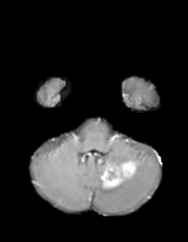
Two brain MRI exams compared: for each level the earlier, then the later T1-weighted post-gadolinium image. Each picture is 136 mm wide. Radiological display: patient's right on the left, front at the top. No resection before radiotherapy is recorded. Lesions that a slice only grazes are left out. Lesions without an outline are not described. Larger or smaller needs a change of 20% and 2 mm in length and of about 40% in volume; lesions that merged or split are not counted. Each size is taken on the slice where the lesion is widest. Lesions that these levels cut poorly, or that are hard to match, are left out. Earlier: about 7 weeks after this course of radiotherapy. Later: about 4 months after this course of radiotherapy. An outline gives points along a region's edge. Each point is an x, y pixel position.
Level 1, earlier: lesion in the left cerebellar hemisphere, 33 mm.
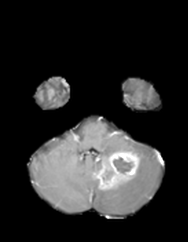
Level 1, later: the lesion in the left cerebellar hemisphere has grown from 33 to 40 mm.
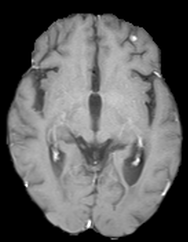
Level 2, earlier: lesion at the surface of the left frontal lobe, 6 mm, outline 130,36 137,36 138,38 137,42 133,43 129,39.
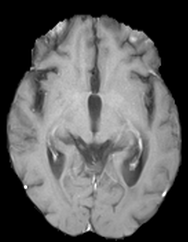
Level 2, later: the lesion at the surface of the left frontal lobe measures about the same, 6 mm, outline 131,37 136,38 134,43 128,41.
- Outlined metastases on the whole exam: two earlier, two now.
- Their volume is 16 mL, previously 8.5 mL.
- Among the lesions described: one larger and one stable.